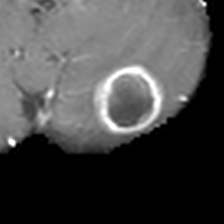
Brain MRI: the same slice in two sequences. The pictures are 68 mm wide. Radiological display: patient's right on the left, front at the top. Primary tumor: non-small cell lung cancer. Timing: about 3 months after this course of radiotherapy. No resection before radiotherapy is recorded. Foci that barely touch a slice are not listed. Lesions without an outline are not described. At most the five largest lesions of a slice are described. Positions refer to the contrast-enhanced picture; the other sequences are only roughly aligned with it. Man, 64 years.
T1-weighted post-gadolinium image.
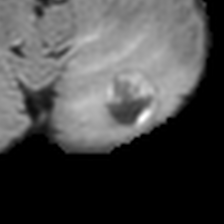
T2 FLAIR image.
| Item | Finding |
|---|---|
| Lesion 1 | metastasis in the left cerebellar hemisphere, 24 × 21 mm, rim-enhancing, edema 13 × 11 mm beside it |